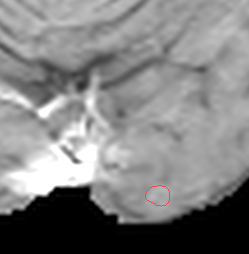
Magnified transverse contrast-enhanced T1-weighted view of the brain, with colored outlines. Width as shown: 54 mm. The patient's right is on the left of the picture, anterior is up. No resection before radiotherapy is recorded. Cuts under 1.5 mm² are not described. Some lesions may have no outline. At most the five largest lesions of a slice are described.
Red: tumor.
A poorly enhancing lesion in the left occipital lobe measures 5 × 5 mm.